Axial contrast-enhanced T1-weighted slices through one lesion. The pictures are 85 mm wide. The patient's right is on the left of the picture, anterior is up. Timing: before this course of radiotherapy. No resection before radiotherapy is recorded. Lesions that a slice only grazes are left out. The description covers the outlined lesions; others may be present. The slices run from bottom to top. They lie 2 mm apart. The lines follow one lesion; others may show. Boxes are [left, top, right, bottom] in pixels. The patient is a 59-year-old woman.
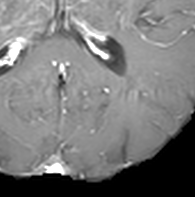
Slice 1: the lesion has no outline here.
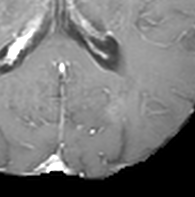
Slice 2: 9 × 8 mm, faint, box [104, 100, 123, 121].
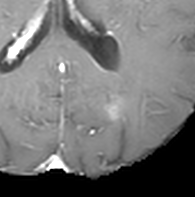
Slice 3: 13 × 9 mm, faint, box [104, 95, 125, 121].
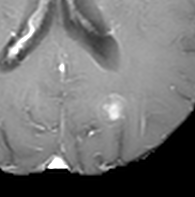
Slice 4: 16 × 15 mm, faint, box [97, 93, 130, 127].
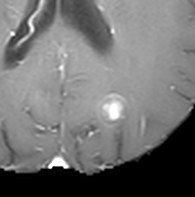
Slice 5: 16 × 15 mm, box [97, 91, 130, 127].
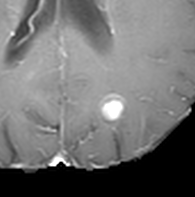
Slice 6: 13 × 13 mm, box [98, 93, 127, 121].
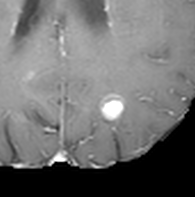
Slice 7: 13 × 13 mm, box [97, 93, 125, 121].
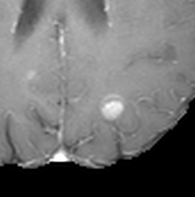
Slice 8: 12 × 11 mm, box [100, 93, 125, 121].
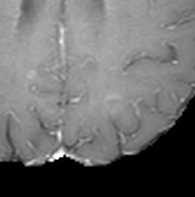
Slice 9: 11 × 10 mm, faint, box [102, 95, 125, 118].
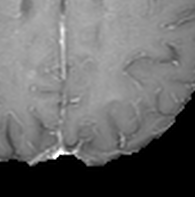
Slice 10: the lesion has no outline here.
There is an enhancing metastasis in the left parietal lobe. Overall size: 16 × 15 mm axially, 17 mm craniocaudally; volume 1.8 mL.